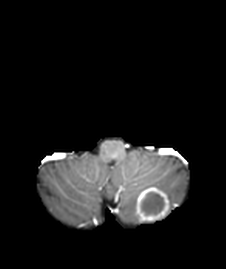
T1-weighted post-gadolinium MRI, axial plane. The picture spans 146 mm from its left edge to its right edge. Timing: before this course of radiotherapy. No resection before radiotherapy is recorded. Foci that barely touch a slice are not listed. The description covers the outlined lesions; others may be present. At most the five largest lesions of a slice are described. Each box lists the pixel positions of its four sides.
There is a ring-enhancing metastasis in the left cerebellar hemisphere, measuring 24 × 22 mm. A rim of enhancement surrounds a non-enhancing core. Position: box left=136, top=187, right=170, bottom=221.